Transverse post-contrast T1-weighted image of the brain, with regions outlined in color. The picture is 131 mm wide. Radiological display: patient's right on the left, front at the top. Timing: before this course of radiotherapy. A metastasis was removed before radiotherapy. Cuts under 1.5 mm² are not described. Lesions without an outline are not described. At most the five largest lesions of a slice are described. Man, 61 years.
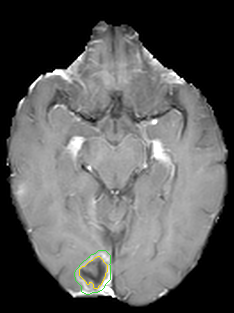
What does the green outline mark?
In the right occipital lobe there is enhancing tissue at the operated site, 26 × 19 mm. Its center does not enhance.
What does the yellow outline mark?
The non-enhancing core, 18 × 15 mm.